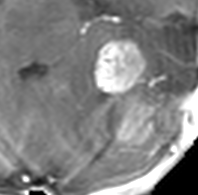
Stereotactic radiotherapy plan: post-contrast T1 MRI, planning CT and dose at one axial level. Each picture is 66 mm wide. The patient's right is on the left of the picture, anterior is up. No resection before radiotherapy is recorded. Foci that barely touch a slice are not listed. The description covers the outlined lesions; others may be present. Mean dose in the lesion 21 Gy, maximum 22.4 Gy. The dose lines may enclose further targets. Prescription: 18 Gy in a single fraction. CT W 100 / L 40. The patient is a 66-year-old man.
An enhancing metastasis in the left cerebellar hemisphere measures 23 × 19 mm.
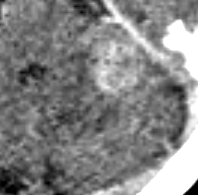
Planning CT at the same level.
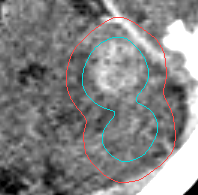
CT with isodose lines: the cyan line is the prescription dose and the red line half of it.
On this slice all or nearly all of the lesion lies inside the prescription line. The prescription dose covers 96% of the lesion's volume. The prescription dose also covers another lesion in the left cerebellar hemisphere.